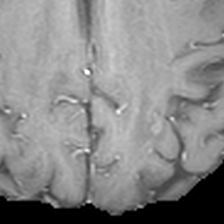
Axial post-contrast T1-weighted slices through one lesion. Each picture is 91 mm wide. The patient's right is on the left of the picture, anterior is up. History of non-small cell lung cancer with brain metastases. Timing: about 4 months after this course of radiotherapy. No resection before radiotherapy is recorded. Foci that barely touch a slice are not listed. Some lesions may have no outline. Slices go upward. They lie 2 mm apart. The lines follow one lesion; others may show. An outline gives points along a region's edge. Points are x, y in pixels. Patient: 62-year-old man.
Slice 1: the lesion has no outline here.
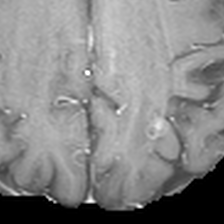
Slice 2: 11 × 8 mm, faint, outline 159,120 164,121 164,129 162,131 164,139 160,142 145,140 144,133 147,127.
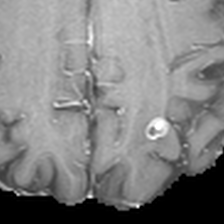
Slice 3: 11 × 8 mm, with a necrotic core, outline 158,117 169,123 167,135 158,140 147,139 144,128.
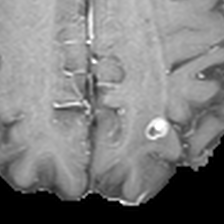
Slice 4: 12 × 9 mm, with a necrotic core, outline 158,117 163,117 168,124 167,134 165,137 159,137 155,142 148,142 144,138 144,131 147,125.
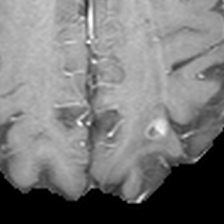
Slice 5: 11 × 7 mm, with a necrotic core, outline 154,120 164,120 167,132 150,142 144,138 144,131.
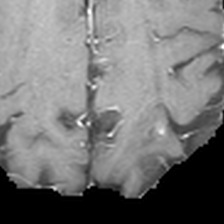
Slice 6: 7 × 4 mm, faint, outline 150,127 156,127 158,129 162,129 164,133 162,135 156,135 150,137 147,134 147,130.
There is an enhancing lesion in the left parietal lobe. Overall size: 12 × 9 mm axially, 10 mm craniocaudally; volume 0.54 mL. The non-enhancing core makes up 11% of its volume.